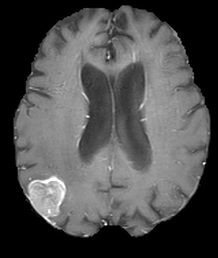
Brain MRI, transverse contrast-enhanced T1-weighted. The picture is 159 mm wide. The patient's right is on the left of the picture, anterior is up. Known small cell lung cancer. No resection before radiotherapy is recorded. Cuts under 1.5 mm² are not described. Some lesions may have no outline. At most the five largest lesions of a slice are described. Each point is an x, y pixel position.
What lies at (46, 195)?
There is a metastasis in the right parieto-occipital region, measuring 35 × 30 mm. A small part of it does not enhance.
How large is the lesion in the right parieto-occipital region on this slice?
About 35 × 30 mm.